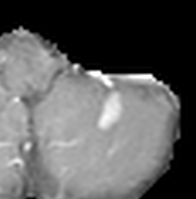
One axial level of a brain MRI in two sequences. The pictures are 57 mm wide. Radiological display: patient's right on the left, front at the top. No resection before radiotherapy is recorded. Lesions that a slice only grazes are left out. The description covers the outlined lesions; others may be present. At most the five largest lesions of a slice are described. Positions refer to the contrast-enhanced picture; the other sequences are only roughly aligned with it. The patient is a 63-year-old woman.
Contrast-enhanced T1-weighted image.
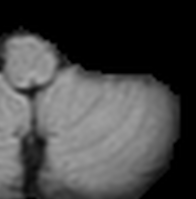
T2 FLAIR image.
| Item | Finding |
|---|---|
| Lesion 1 | enhancing metastasis in the left cerebellar hemisphere, 12 × 7 mm, edema 15 × 9 mm |